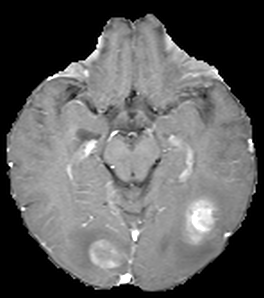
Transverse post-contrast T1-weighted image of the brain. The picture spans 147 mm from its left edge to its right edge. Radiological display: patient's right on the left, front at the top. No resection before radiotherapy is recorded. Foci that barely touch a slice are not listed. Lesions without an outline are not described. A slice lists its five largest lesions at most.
Two lesions are outlined on this slice. An enhancing metastasis, 22 × 16 mm, lies near the tentorium on the right. There is a metastasis in the left cerebral hemisphere, measuring 28 × 21 mm.